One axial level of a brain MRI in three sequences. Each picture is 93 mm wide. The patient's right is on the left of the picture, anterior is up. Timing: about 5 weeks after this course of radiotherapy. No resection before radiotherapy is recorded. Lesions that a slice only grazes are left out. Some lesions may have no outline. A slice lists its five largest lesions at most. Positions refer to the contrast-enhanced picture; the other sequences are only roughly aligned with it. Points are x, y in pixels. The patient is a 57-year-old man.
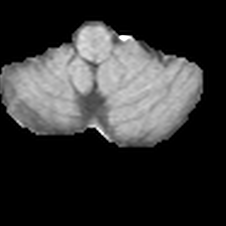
Unenhanced T1-weighted image.
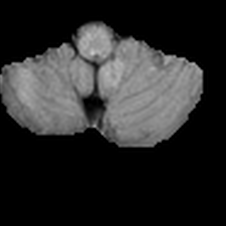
FLAIR image.
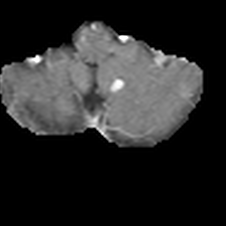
Contrast-enhanced T1-weighted image.
An enhancing lesion in the left medial cerebellum measures 8 × 6 mm. Position: (117, 84).